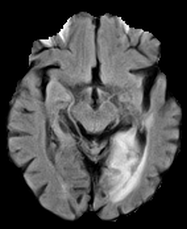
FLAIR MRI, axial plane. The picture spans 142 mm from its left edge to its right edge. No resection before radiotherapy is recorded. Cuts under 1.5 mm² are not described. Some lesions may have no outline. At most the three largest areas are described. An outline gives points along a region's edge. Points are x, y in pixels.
Findings: A lesion of 13 × 12 mm near the tentorium on the left has surrounding bright signal, in keeping with edema, over 49 × 25 mm. Extent of the bright signal: outline 147,147 144,166 138,178 139,182 138,184 126,196 119,201 113,202 111,198 111,191 113,188 119,185 122,178 120,172 114,167 112,167 111,163 113,161 123,162 125,160 129,161 134,159 134,163 128,167 128,170 132,176 140,167 144,158. A further patch of bright signal, 14 × 13 mm, borders the same lesion. Extent of the bright signal: outline 120,134 131,134 134,139 133,146 129,146 128,143 126,147 119,147 117,136.
Impression: Perilesional edema.